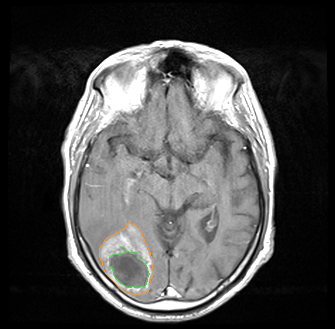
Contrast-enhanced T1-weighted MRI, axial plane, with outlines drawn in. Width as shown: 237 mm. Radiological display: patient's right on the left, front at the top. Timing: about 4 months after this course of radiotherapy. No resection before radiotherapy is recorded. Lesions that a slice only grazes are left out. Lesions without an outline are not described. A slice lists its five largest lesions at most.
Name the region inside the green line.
The necrotic core, 32 × 24 mm.
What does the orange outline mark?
In the right cerebral hemisphere there is an enhancing mass, 50 × 36 mm. A rim of enhancement surrounds a non-enhancing core.